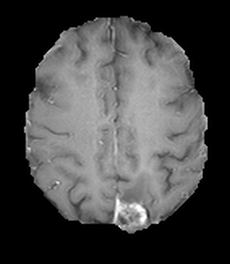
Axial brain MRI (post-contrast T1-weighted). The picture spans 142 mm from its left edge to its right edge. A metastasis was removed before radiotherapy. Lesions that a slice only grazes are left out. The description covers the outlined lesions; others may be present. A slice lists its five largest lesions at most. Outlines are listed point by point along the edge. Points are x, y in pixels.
Findings: Enhancing tissue at the operated site, 26 × 21 mm, lies in the left parieto-occipital region. Its center does not enhance. Position: outline 117,193 129,202 138,203 145,208 148,215 148,221 145,225 122,229 113,223 113,210 115,208 113,199.
Impression: Enhancing tissue at the operated site in the left parieto-occipital region.